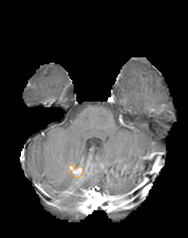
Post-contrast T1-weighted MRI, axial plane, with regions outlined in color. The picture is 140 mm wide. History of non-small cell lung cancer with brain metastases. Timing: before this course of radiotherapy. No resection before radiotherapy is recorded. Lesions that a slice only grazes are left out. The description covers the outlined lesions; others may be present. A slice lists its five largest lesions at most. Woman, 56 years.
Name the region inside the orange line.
An enhancing lesion in the right cerebellar hemisphere measures 12 × 8 mm.